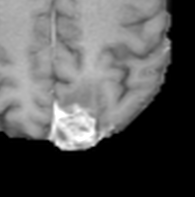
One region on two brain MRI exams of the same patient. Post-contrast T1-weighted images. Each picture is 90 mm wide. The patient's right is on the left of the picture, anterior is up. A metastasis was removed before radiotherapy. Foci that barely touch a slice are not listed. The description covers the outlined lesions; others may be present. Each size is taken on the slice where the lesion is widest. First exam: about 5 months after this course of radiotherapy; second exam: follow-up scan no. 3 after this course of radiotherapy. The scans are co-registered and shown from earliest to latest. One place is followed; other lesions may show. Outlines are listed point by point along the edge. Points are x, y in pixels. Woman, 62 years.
First exam: 32 × 21 mm, 7.0 mL, outline 53,102 61,108 72,103 86,108 97,119 97,129 107,129 110,135 85,151 59,150 47,139.
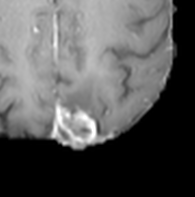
Second exam: 26 × 20 mm, 4.2 mL, outline 57,103 72,113 77,104 96,122 97,137 83,149 64,147 54,138.
Findings: The images follow enhancing tissue at the operated site in the left parieto-occipital region. On the second exam, it measures 26 mm against 32 mm before (volume 7.0 to 4.2 mL).